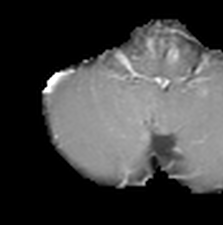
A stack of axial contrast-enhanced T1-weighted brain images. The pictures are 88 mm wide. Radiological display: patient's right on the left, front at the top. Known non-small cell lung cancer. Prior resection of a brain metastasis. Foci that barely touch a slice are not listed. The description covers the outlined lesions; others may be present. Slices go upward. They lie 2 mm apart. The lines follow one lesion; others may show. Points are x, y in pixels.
Slice 1: the lesion has no outline here.
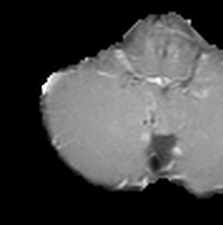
Slice 2: 4 mm, faint, (145, 136).
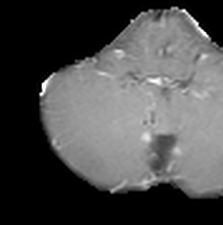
Slice 3: 4 mm, (146, 136).
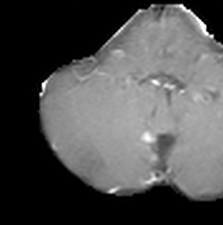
Slice 4: 6 × 5 mm, (148, 137).
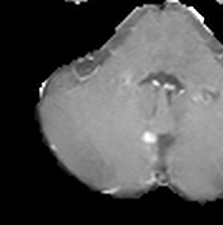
Slice 5: 7 × 6 mm, (148, 137).
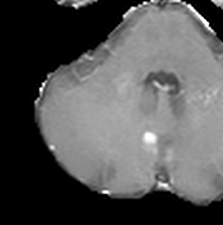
Slice 6: 8 × 6 mm, (149, 138).
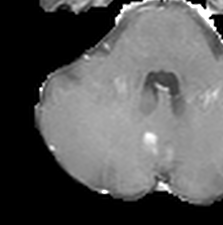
Slice 7: 10 × 8 mm, (150, 140).
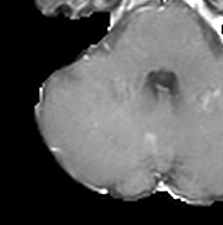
Slice 8: 6 × 5 mm, faint, (149, 138).
- The images show an enhancing nodule in the right medial cerebellum.
- It measures 10 × 8 mm in the axial plane and 13 mm in total height, with a volume of 0.30 mL.